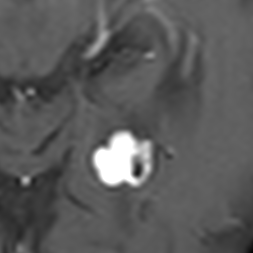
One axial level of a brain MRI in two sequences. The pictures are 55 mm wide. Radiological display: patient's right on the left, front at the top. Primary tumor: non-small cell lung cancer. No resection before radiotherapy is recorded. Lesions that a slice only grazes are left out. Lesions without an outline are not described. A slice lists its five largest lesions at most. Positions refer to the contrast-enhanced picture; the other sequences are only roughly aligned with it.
Contrast-enhanced T1-weighted image.
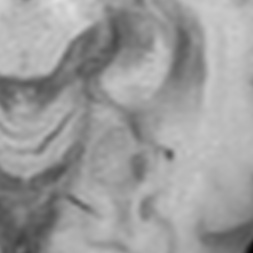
Pre-contrast T1-weighted image.
{"lesion 1": "enhancing lesion in the left cerebral hemisphere, 16 × 13 mm, small non-enhancing parts"}